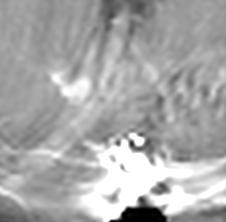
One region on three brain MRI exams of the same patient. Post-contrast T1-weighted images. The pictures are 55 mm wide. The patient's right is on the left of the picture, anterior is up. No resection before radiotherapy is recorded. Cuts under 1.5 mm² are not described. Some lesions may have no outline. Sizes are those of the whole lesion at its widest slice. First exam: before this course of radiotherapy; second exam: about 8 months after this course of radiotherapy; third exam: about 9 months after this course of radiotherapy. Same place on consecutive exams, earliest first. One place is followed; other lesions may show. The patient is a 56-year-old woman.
First exam: 12 × 8 mm, 0.37 mL.
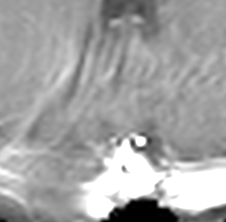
Second exam: no lesion outlined at this place.
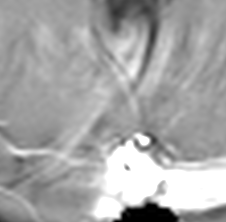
Third exam: no lesion outlined at this place.
A lesion in the right cerebellar hemisphere is followed. On the second exam, it is not outlined any more (12 mm before). On the third exam, it still has no outline.